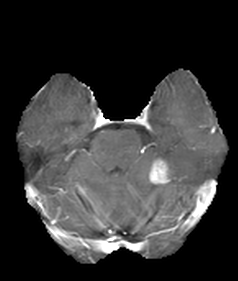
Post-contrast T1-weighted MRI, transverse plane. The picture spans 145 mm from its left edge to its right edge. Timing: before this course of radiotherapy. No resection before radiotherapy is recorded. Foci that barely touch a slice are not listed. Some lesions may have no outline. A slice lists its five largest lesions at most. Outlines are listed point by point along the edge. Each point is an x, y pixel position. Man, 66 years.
{"lesion 1": "enhancing lesion in the left cerebellar hemisphere, 17 × 16 mm; outline 155,159 164,159 168,163 170,175 169,184 157,185 149,182 147,171"}